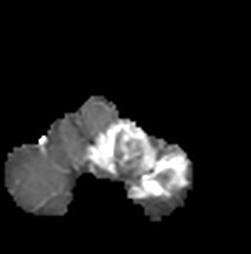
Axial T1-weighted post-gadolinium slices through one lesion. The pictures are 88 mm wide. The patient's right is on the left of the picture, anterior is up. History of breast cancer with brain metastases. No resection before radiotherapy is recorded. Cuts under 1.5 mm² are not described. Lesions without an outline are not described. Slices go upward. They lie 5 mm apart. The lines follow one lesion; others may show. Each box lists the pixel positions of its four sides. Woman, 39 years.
Slice 1: 39 × 27 mm, with a necrotic core, box left=84, top=119, right=190, bottom=202.
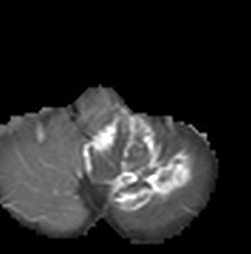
Slice 2: 39 × 34 mm, with a necrotic core, box left=83, top=111, right=190, bottom=213.
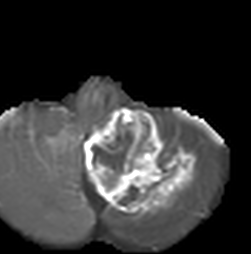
Slice 3: 40 × 37 mm, with a necrotic core, box left=83, top=107, right=196, bottom=213.
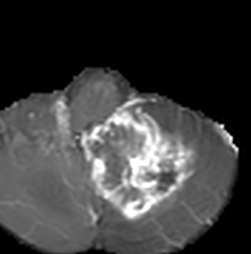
Slice 4: 43 × 38 mm, with a necrotic core, box left=81, top=108, right=199, bottom=219.
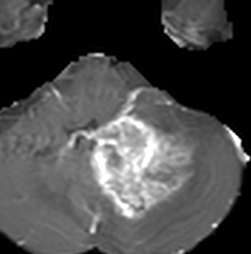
Slice 5: 45 × 40 mm, box left=70, top=104, right=199, bottom=219.
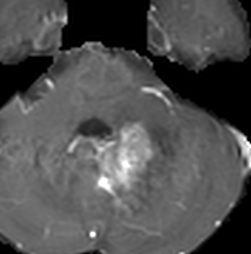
Slice 6: 34 × 28 mm, box left=67, top=120, right=156, bottom=215.
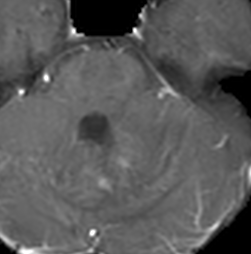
Slice 7: 24 × 20 mm, faint, box left=84, top=130, right=147, bottom=193.
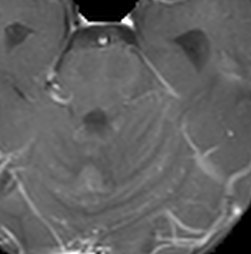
Slice 8: the lesion has no outline here.
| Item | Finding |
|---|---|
| Lesion | metastasis in the left cerebellar hemisphere |
| Size | 45 × 40 mm axial, 34 mm high, 26 mL |
| Necrotic core | 12% |